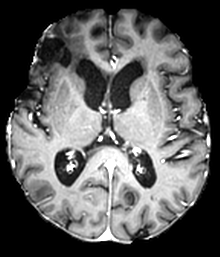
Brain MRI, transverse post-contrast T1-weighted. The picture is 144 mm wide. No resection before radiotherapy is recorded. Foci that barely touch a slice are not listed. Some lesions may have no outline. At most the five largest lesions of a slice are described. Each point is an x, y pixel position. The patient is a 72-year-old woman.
There is a largely non-enhancing lesion in the left parieto-occipital region, measuring 13 × 11 mm. Location in the picture: (129, 198).